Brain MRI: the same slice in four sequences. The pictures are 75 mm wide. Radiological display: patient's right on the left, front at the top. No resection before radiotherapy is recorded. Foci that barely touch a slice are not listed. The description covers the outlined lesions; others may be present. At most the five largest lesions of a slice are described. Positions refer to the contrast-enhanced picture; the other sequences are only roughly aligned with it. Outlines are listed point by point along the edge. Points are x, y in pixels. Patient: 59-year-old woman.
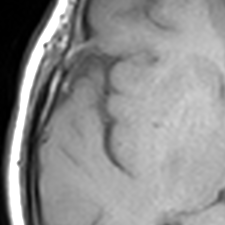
Unenhanced T1-weighted image.
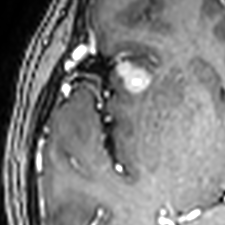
Contrast-enhanced T1-weighted image.
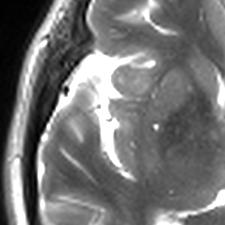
T2-weighted image.
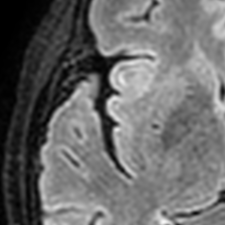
T2 FLAIR image.
There is a metastasis in the right fronto-insular region, measuring 16 × 10 mm. In the picture: outline 117,56 127,56 138,67 155,75 149,91 137,94 122,85 113,73 113,60.